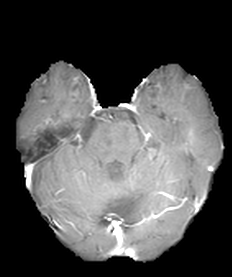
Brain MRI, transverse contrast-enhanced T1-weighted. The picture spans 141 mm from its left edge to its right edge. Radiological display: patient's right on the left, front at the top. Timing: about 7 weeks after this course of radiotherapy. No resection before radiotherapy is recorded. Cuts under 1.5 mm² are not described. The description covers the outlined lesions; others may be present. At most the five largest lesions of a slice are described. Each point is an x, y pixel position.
Findings: In the medial cerebellum, mostly on the left there is a faint lesion, 41 × 22 mm. Position: (129, 201).
Impression: Faint lesion in the medial cerebellum, mostly on the left.